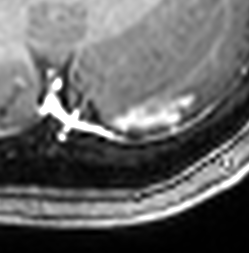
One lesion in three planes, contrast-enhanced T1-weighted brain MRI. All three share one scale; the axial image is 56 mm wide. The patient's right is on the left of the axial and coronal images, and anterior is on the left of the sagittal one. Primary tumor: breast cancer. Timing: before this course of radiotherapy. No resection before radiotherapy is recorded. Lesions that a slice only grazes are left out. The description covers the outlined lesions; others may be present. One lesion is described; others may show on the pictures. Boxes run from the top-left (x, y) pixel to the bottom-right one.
Axial: 20 × 10 mm, box (113, 91) to (194, 136).
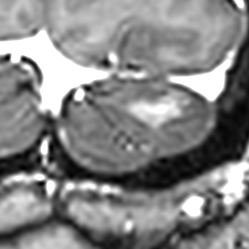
Coronal: 16 × 8 mm, box (121, 91) to (193, 127).
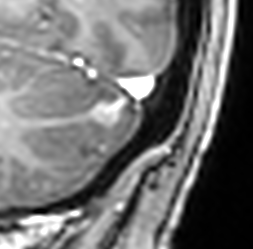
Sagittal: 12 × 7 mm, box (83, 95) to (134, 127).
Findings: There is a metastasis in the left cerebellar hemisphere. Overall size: 20 × 10 mm axially, 8 mm craniocaudally; volume 0.65 mL.